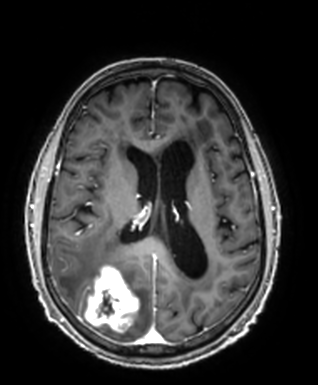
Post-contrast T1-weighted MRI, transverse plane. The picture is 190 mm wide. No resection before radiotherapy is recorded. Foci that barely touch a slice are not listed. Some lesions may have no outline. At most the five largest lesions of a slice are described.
An enhancing metastasis in the right cerebral hemisphere measures 42 × 36 mm. A small part of it does not enhance.